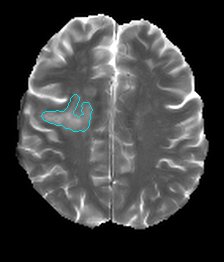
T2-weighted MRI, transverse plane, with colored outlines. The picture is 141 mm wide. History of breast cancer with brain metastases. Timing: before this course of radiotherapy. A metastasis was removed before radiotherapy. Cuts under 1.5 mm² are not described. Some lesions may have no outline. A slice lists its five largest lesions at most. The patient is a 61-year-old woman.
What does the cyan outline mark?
Edema, covering 3.4 cm² of this slice.